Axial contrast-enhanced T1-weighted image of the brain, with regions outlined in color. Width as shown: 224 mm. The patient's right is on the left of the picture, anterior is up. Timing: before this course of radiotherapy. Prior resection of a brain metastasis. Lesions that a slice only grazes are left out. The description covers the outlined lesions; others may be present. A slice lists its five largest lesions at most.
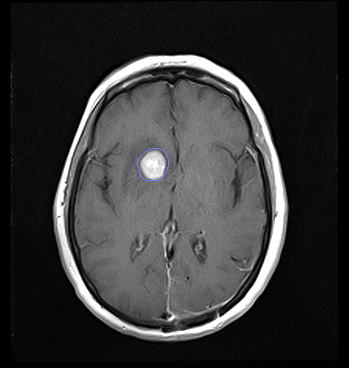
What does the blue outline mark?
An enhancing mass in the right cerebral hemisphere measures 22 × 20 mm.